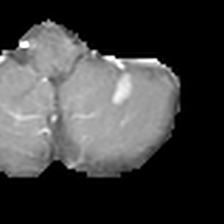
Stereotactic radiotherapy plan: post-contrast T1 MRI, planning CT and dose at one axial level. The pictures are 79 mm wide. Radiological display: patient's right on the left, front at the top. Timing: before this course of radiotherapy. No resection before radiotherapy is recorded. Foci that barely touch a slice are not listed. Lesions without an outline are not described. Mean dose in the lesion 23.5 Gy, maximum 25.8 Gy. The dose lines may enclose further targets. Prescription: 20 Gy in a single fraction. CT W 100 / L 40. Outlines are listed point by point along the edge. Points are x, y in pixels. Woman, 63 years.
A metastatic lesion in the left cerebellar hemisphere measures 12 × 7 mm. Position: outline 126,72 132,76 132,92 122,104 114,104 112,91 115,82 118,76.
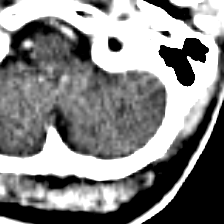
Planning CT at the same level.
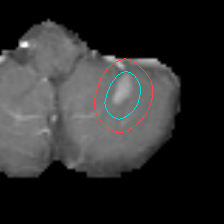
MRI with isodose lines: the cyan line is the prescription dose and the red line half of it.
{"prescription line": "encloses all or nearly all of the lesion on this slice", "covered by the prescription dose": "91% of the volume", "half-dose region": "26 × 20 mm"}